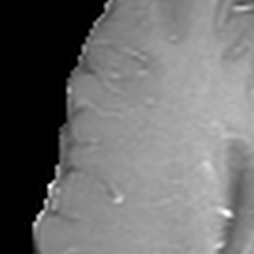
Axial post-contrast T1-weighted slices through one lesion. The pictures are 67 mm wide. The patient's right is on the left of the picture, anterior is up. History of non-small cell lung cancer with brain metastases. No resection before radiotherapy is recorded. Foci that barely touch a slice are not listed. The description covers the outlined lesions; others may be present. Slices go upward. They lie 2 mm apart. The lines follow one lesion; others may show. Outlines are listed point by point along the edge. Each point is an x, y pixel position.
Slice 1: the lesion has no outline here.
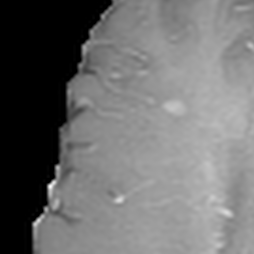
Slice 2: 7 × 4 mm, faint, outline (168, 100) (183, 101) (188, 111) (181, 116) (166, 112) (161, 105).
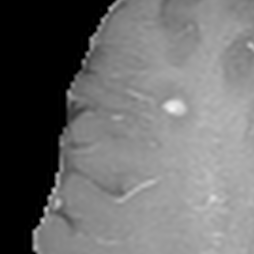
Slice 3: 7 × 5 mm, outline (170, 97) (179, 97) (187, 105) (183, 115) (171, 116) (162, 108) (162, 101).
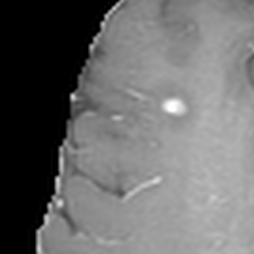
Slice 4: 7 × 6 mm, outline (166, 97) (179, 97) (187, 105) (187, 111) (181, 116) (165, 115) (161, 102).
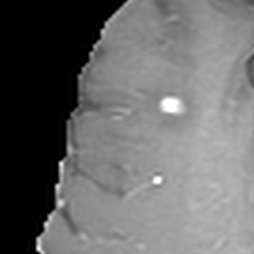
Slice 5: 7 × 6 mm, outline (162, 97) (179, 97) (184, 103) (183, 112) (178, 116) (165, 115) (157, 106).
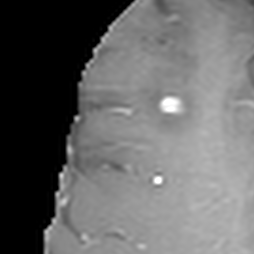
Slice 6: 9 × 7 mm, outline (163, 93) (178, 93) (186, 97) (186, 109) (178, 117) (160, 114) (156, 99).
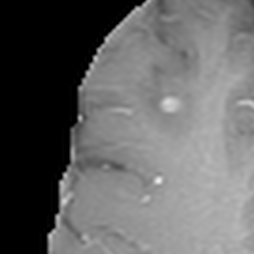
Slice 7: 7 × 5 mm, outline (162, 96) (179, 96) (185, 103) (183, 111) (162, 113).
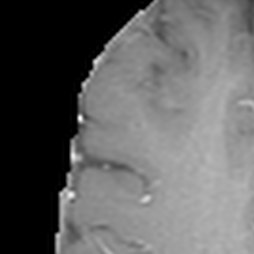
Slice 8: the lesion has no outline here.
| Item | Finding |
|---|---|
| Lesion | enhancing metastasis in the right frontal lobe |
| Size | 9 × 7 mm axial, 12 mm high, 0.33 mL |